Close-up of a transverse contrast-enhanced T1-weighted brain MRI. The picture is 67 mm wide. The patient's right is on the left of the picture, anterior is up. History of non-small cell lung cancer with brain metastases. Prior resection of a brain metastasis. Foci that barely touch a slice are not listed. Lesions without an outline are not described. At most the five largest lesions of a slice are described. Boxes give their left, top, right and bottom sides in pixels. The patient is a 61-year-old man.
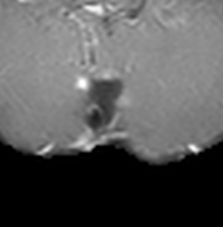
Findings: An enhancing nodule in the right medial cerebellum measures 6 × 5 mm. Location in the picture: box left=75, top=75, right=89, bottom=91. A poorly enhancing lesion in the cerebellum near the midline measures 3 mm. Location in the picture: box left=119, top=96, right=128, bottom=105.
Impression: Multiple brain metastases.